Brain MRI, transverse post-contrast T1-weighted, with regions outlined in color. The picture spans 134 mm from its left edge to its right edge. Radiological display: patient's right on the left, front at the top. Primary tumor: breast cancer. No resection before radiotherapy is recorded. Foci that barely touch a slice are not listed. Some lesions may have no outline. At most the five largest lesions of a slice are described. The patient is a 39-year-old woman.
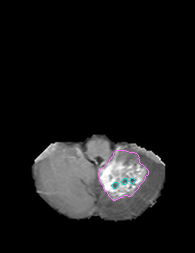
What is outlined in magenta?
There is an enhancing mass in the left cerebellar hemisphere, measuring 36 × 31 mm. It is partly non-enhancing, probably from necrosis.
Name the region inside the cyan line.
The necrotic core, 4 mm.